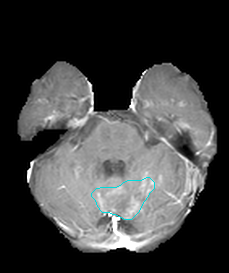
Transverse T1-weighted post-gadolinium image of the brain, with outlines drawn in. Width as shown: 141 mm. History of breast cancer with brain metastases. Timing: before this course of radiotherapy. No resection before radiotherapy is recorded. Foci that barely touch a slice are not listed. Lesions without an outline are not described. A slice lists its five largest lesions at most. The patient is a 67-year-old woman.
Cyan: tumor.
{"lesion 1": "lesion in the cerebellum on both sides of the midline, 39 × 24 mm, faint"}